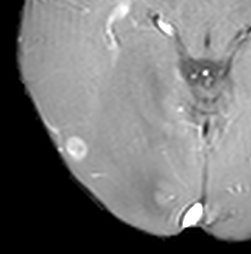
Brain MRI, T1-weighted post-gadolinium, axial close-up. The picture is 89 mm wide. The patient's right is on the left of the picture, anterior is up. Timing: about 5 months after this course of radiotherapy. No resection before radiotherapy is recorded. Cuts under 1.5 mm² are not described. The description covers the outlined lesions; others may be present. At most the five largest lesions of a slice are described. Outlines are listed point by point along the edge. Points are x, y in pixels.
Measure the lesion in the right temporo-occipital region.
About 12 × 9 mm.
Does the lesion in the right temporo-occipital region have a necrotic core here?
No necrotic core is outlined in it.
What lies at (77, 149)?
There is an enhancing lesion in the right temporo-occipital region, measuring 12 × 9 mm.